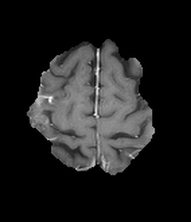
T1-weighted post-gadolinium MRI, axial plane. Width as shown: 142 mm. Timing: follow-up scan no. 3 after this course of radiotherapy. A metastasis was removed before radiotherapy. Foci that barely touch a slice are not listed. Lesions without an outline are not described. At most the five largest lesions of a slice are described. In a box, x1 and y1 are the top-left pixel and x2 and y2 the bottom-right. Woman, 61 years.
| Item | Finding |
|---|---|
| Lesion 1 | enhancing tissue at the site of surgery in the right frontal region, 8 × 5 mm; box x1=47 y1=95 x2=54 y2=105 |